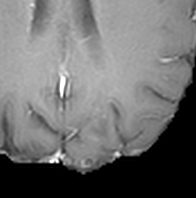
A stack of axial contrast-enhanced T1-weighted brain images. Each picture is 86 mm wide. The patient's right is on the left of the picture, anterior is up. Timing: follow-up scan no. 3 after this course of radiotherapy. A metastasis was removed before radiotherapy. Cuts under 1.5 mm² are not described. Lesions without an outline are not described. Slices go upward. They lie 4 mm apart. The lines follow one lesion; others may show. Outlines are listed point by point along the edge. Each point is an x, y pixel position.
Slice 1: the lesion has no outline here.
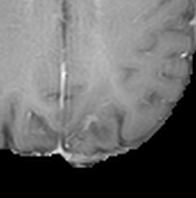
Slice 2: 18 × 10 mm, faint, outline 87,115 96,115 113,127 118,138 113,147 98,145 83,130 83,119.
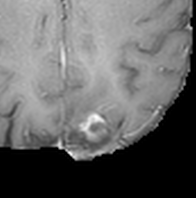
Slice 3: 16 × 14 mm, outline 90,111 97,111 111,125 111,135 100,143 88,142 77,125.
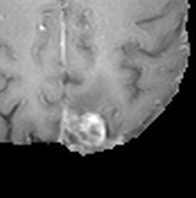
Slice 4: 23 × 17 mm, with a non-enhancing core, outline 63,109 70,115 98,113 106,125 106,140 99,147 78,146 74,135 61,133.
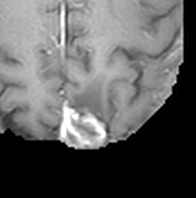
Slice 5: 25 × 20 mm, with a non-enhancing core, outline 64,102 71,108 86,108 106,122 106,140 101,147 77,150 61,140.
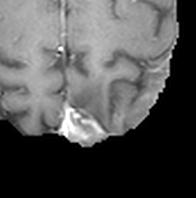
Slice 6: 23 × 15 mm, with a non-enhancing core, outline 66,102 90,113 105,130 105,137 93,143 78,143 60,134 62,121 58,116.
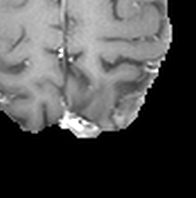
Slice 7: 18 × 11 mm, outline 66,111 76,113 96,124 99,127 97,135 94,138 77,138 69,130 61,129 58,121.
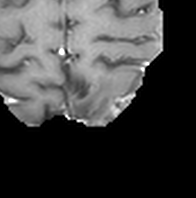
Slice 8: the lesion has no outline here.
Findings: There is enhancing tissue at the site of surgery in the left parietal lobe. It measures 25 × 20 mm in the axial plane and 23 mm in total height, with a volume of 4.2 mL.